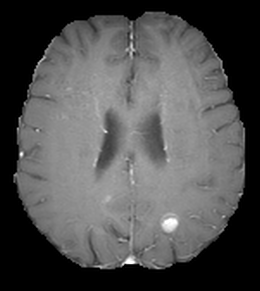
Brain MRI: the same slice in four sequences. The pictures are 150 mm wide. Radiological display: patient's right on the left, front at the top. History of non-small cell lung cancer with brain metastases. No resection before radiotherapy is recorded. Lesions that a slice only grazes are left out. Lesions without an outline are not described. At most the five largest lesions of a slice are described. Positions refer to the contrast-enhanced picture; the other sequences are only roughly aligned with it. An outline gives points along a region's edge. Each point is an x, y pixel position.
Post-contrast T1-weighted image.
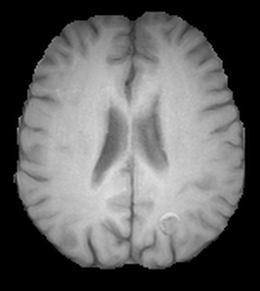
Unenhanced T1-weighted image.
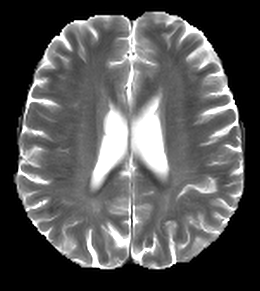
T2-weighted image.
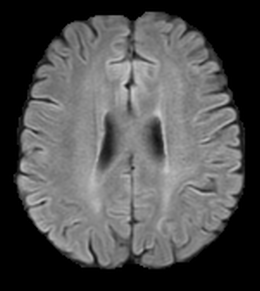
FLAIR image.
Findings: A poorly enhancing lesion, 5 × 4 mm, lies in the right parietal lobe. Position: outline (105, 195) (110, 195) (109, 202) (102, 201). In the left parietal lobe there is a metastatic lesion, 14 × 13 mm. T2/FLAIR-bright signal of 8 × 3 mm, in keeping with edema, is outlined beside it. In the picture: outline (168, 212) (174, 212) (180, 218) (178, 230) (169, 236) (158, 226) (160, 217).
Impression: Multiple brain metastases.